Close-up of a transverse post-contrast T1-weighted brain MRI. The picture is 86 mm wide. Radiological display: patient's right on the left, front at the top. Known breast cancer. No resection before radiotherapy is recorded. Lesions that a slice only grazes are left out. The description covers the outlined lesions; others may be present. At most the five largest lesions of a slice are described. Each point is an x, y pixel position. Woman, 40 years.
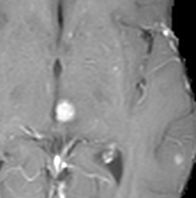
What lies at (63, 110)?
Near the midline there is a metastasis, 10 × 9 mm.
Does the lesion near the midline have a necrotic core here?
No necrotic core is outlined in it.